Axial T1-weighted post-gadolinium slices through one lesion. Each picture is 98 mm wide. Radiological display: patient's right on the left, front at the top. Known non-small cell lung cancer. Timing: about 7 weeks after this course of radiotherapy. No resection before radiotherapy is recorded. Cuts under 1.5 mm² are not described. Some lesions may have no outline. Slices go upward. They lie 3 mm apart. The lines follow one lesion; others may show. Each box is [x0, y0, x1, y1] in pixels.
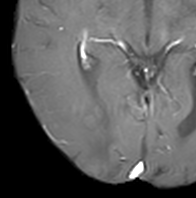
Slice 1: the lesion has no outline here.
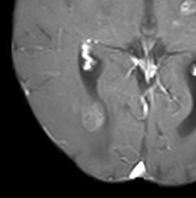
Slice 2: 16 × 13 mm, faint, box [81, 102, 106, 133].
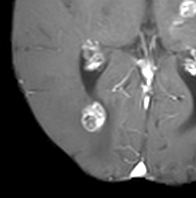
Slice 3: 16 × 14 mm, box [81, 101, 108, 132].
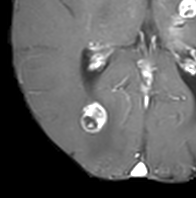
Slice 4: 17 × 14 mm, box [79, 101, 108, 135].
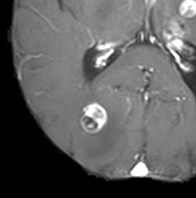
Slice 5: 16 × 15 mm, box [79, 103, 108, 134].
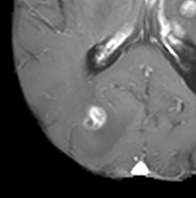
Slice 6: 13 × 12 mm, box [83, 105, 108, 130].
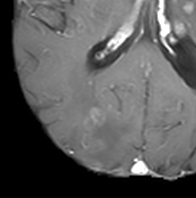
Slice 7: 14 × 12 mm, faint, box [83, 106, 108, 130].
There is an enhancing metastasis in the right parieto-occipital region. It measures 17 × 14 mm in the axial plane and 16 mm in total height, with a volume of 2.2 mL.